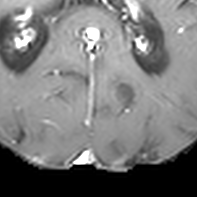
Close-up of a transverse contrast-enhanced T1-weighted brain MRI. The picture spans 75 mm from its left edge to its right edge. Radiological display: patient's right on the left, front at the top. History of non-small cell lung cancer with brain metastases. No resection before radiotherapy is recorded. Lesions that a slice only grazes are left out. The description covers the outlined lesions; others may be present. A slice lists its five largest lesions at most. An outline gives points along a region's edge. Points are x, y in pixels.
Findings: A lesion in the left parieto-occipital region measures 10 × 9 mm. In the picture: outline 118,83 127,83 135,88 135,98 128,108 113,102.
Impression: Lesion in the left parieto-occipital region.